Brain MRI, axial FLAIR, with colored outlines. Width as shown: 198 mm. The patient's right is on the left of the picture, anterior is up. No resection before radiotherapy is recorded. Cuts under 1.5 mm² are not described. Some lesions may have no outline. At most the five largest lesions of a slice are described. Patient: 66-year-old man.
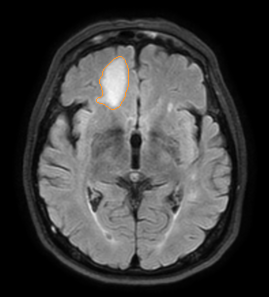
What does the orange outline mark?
FLAIR-bright signal (edema or treatment change), covering 5.9 cm² of this slice.